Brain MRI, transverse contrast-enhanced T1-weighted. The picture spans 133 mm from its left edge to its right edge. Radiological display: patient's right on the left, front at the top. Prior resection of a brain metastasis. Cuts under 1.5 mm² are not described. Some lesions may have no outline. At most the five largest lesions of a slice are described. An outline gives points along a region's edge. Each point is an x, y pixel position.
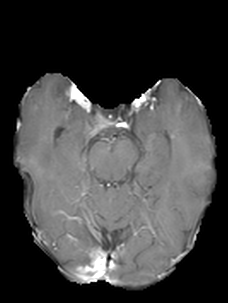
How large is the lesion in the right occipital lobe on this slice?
About 18 × 14 mm.
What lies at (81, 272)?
In the right occipital lobe there is enhancing tissue at the site of surgery, 18 × 14 mm.
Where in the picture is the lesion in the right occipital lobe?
Outline 80,251 92,251 97,256 95,267 89,271 85,280 75,275 75,266 72,263 73,257, except outline 83,256 89,256 91,258 90,264 84,266 80,264.